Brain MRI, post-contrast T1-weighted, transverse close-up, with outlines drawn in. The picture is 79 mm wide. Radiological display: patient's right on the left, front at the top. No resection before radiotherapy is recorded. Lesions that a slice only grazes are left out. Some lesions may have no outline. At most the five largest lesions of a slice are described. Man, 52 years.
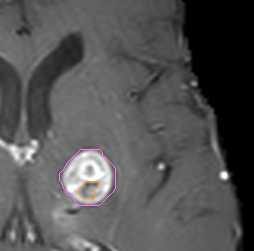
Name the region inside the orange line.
The necrotic core, 7 × 5 mm.
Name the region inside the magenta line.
An enhancing metastasis in the left deep gray matter measures 18 × 18 mm. It is partly non-enhancing, probably from necrosis.